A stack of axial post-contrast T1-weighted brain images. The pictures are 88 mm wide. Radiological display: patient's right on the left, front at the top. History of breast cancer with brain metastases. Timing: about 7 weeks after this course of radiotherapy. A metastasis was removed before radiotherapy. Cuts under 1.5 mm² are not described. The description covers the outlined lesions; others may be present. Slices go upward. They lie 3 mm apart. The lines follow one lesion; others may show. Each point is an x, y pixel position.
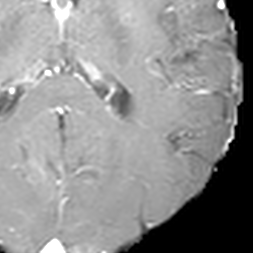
Slice 1: the lesion has no outline here.
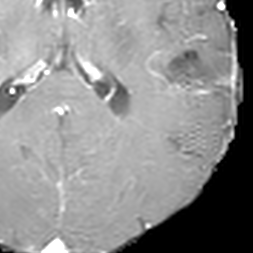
Slice 2: 21 × 19 mm, faint, (185, 79).
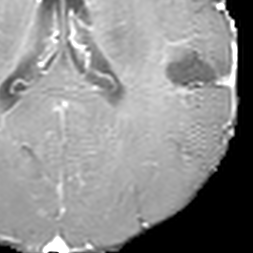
Slice 3: 22 × 18 mm, faint, (191, 74).
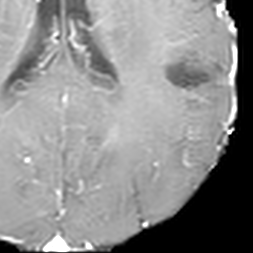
Slice 4: 18 × 14 mm, faint, (188, 76).
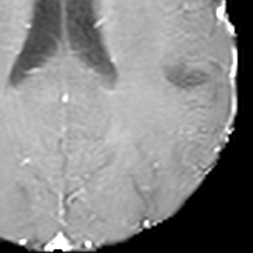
Slice 5: 16 × 12 mm, faint, (181, 78).
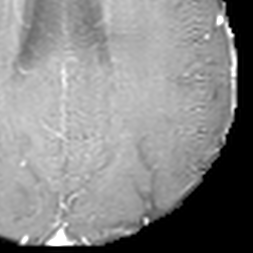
Slice 6: the lesion has no outline here.
The images show outlined tissue at the operated site in the left parietal lobe. It measures 22 × 18 mm in the axial plane and 13 mm in total height, with a volume of 2.4 mL.